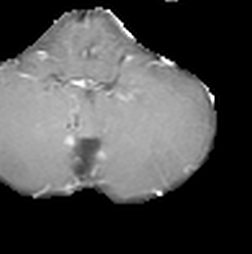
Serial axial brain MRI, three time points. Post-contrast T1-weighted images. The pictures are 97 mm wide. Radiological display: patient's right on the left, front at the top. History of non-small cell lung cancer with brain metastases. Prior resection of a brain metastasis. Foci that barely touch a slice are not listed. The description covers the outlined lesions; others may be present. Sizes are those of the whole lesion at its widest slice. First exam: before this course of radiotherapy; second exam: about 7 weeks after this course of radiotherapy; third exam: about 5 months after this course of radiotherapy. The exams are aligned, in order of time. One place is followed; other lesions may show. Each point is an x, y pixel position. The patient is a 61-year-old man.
First exam: 5 mm, 0.07 mL, faint, (100, 155).
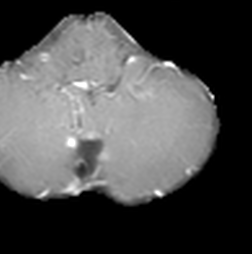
Second exam: 5 × 3 mm, 0.08 mL in two parts, faint, (104, 156).
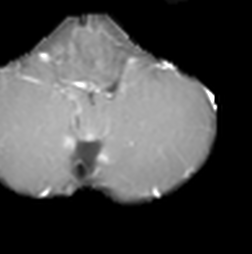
Third exam: 10 × 6 mm, 0.31 mL, (103, 159).
The images follow a metastasis in the left medial cerebellum. On the second exam, it has a volume of 0.08 mL, previously 0.07 mL. On the third exam, it has a volume of 0.31 mL, previously 0.08 mL.